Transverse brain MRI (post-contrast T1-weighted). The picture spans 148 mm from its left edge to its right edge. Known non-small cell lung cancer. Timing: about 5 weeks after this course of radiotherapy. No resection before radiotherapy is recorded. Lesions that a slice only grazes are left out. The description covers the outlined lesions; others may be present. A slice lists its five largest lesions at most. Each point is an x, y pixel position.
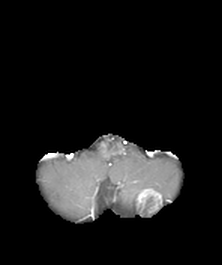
Findings: In the left cerebellar hemisphere there is an enhancing lesion, 20 × 18 mm. Position: (149, 202).
Impression: Enhancing mass in the left cerebellar hemisphere.